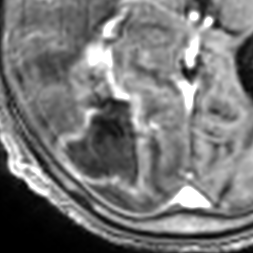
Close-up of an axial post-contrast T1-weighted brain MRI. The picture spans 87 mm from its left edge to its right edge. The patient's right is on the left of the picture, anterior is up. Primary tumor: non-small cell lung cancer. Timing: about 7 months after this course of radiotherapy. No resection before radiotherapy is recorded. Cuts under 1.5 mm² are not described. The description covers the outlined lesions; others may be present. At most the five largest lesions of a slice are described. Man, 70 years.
A ring-enhancing lesion, 57 × 37 mm, lies in the right cerebral hemisphere. It enhances as a rim around a necrotic center.